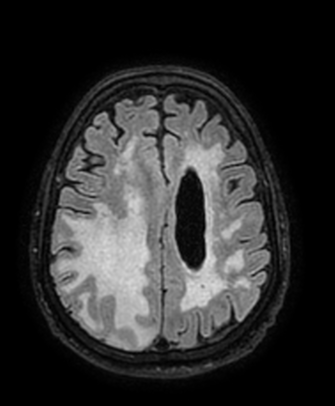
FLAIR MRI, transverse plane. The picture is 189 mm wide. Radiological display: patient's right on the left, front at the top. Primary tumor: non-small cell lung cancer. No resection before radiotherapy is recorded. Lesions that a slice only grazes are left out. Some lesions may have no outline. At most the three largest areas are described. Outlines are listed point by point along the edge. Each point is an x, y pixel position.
{"edema 1": "91 × 53 mm; outline (129, 187) (140, 201) (150, 252) (145, 269) (149, 283) (142, 289) (149, 315) (138, 319) (154, 326) (156, 333) (143, 347) (127, 331) (116, 328) (115, 302) (110, 296) (97, 298) (92, 278) (66, 292) (64, 286) (77, 274) (58, 270) (62, 260) (74, 258) (81, 250) (65, 218) (95, 221) (97, 206) (105, 205) (117, 222) (127, 214) (124, 196)", "edema 2": "19 × 10 mm; outline (83, 292) (91, 293) (88, 303) (88, 312) (92, 325) (88, 325) (79, 316) (79, 312) (83, 306) (83, 303) (79, 298)", "edema 3": "10 × 4 mm; outline (113, 335) (127, 340) (127, 345) (117, 344) (112, 342) (110, 338)"}